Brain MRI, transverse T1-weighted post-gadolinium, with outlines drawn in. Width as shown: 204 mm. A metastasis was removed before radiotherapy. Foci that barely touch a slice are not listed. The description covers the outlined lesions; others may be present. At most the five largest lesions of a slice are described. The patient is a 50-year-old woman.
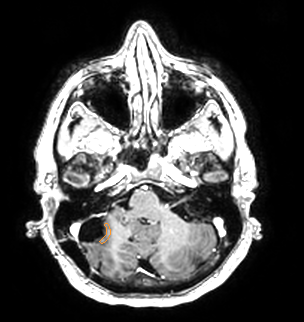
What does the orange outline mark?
Outlined tissue at the site of surgery, 13 mm long and up to 3 mm thick, lies over the right cerebellar hemisphere. It is faint on this slice.